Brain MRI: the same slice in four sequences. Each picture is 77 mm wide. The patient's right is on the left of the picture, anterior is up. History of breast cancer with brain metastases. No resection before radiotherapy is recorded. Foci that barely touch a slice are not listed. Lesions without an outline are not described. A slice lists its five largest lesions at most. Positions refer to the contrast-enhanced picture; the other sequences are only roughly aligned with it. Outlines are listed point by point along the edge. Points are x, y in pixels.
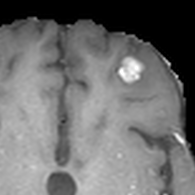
T1-weighted post-gadolinium image.
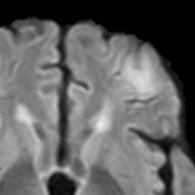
T2 FLAIR image.
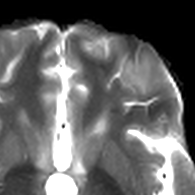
T2-weighted image.
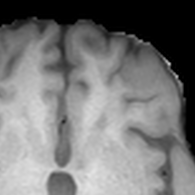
Unenhanced T1-weighted image.
{"lesion 1": "enhancing metastasis at the surface of the left frontal lobe, 9 × 9 mm, edema 8 × 5 mm beside it; outline 126,60 135,60 141,65 138,77 135,80 126,80 120,74"}